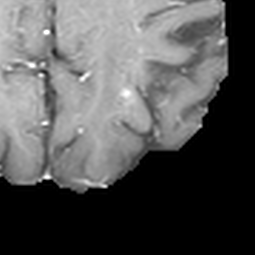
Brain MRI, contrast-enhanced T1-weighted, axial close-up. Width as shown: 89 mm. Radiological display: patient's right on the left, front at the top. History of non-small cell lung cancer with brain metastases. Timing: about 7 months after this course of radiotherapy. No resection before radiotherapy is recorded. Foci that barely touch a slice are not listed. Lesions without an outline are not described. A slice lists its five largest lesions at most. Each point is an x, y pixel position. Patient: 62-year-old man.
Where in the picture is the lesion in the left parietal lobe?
(124, 98).
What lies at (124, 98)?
In the left parietal lobe there is a metastasis, 7 × 5 mm.